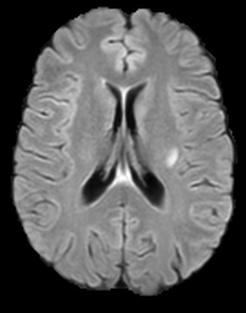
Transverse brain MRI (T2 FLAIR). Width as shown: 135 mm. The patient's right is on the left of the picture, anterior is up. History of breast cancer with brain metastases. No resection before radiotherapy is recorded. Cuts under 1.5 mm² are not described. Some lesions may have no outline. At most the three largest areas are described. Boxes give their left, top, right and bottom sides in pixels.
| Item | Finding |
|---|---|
| Edema 1 | 13 × 7 mm; box left=165, top=148, right=180, bottom=170 |